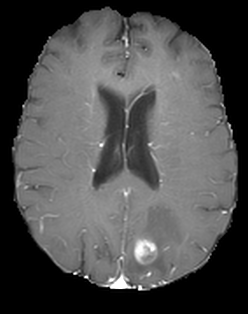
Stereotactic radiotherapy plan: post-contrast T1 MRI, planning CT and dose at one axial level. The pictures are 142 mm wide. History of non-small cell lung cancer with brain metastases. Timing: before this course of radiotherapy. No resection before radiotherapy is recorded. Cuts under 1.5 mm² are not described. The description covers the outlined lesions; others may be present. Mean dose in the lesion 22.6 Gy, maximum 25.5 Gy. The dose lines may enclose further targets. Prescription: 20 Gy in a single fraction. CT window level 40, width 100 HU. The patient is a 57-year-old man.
An enhancing lesion in the left parieto-occipital region measures 16 × 15 mm. A necrotic, non-enhancing core lies within it.
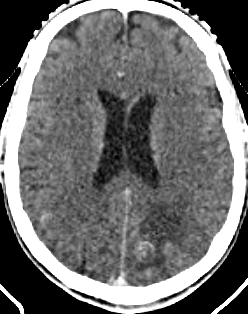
Planning CT at the same level.
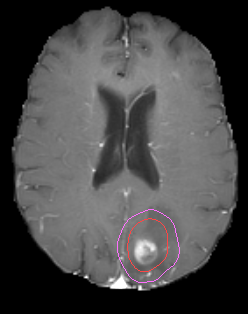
MRI with isodose lines: the red line is the prescription dose and the magenta line half of it.
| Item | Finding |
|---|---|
| Prescription line | encloses all or nearly all of the lesion on this slice |
| Covered by the prescription dose | 84% of the volume |